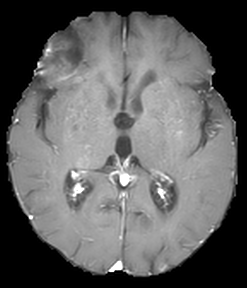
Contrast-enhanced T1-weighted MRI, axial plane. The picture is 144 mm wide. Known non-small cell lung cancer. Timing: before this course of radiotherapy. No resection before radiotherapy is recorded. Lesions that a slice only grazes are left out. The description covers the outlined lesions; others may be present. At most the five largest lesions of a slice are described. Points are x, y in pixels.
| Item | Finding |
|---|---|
| Lesion 1 | poorly enhancing lesion in the right frontal lobe, 40 × 25 mm; (66, 52) |
| Lesion 2 | lesion in the left parieto-occipital region, 10 × 7 mm; (145, 219) |